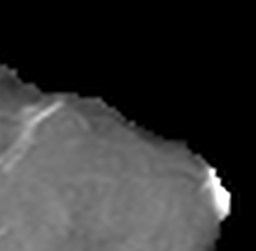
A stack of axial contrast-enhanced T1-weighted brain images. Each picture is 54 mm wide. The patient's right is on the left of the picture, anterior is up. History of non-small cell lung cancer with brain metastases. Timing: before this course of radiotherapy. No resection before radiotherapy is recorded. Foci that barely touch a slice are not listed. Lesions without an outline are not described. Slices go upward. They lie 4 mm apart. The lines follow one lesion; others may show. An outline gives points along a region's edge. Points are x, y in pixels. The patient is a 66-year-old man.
Slice 1: the lesion has no outline here.
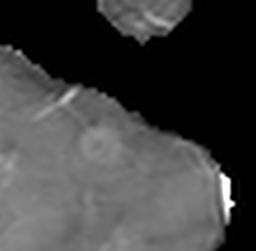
Slice 2: 9 × 8 mm, faint, outline 94,124 117,132 118,150 109,160 86,160 78,153 83,131.
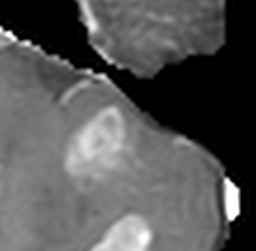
Slice 3: 19 × 14 mm, outline 104,106 119,106 131,122 132,160 116,178 80,188 63,170 63,148 70,131.
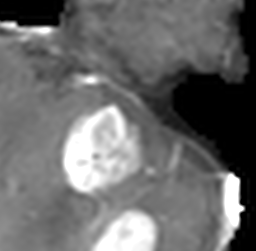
Slice 4: 21 × 17 mm, outline 99,107 121,108 140,128 140,166 105,192 71,192 59,174 60,146 75,121.
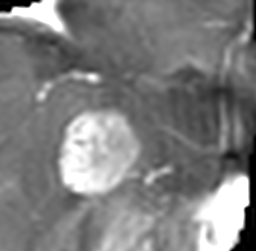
Slice 5: 23 × 19 mm, outline 95,107 131,110 145,134 145,165 101,201 83,202 60,191 54,163 65,122.
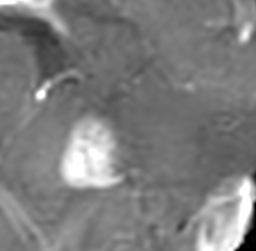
Slice 6: 18 × 16 mm, outline 94,111 112,116 127,143 127,180 109,193 81,193 58,178 69,126.
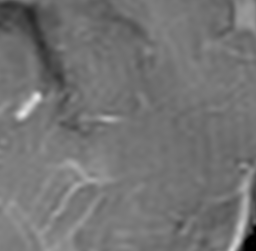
Slice 7: the lesion has no outline here.
There is an enhancing lesion in the left cerebellar hemisphere. Overall size: 23 × 19 mm axially, 20 mm craniocaudally; volume 3.8 mL.